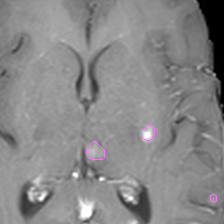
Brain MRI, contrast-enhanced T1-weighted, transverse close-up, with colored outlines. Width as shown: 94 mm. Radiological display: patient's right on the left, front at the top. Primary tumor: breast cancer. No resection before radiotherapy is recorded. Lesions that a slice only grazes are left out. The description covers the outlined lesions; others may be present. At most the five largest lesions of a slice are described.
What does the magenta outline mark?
A poorly enhancing lesion, 8 × 7 mm, lies near the midline. There is a metastasis in the left subinsular region, measuring 6 × 5 mm. There is a poorly enhancing lesion in the left temporal lobe, measuring 3 mm.